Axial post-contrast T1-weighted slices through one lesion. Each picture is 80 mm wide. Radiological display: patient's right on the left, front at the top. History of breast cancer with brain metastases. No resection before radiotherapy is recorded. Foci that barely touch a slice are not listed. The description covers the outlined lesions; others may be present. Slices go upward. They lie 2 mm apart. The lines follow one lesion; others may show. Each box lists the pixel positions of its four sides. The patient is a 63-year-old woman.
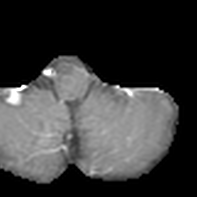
Slice 1: the lesion has no outline here.
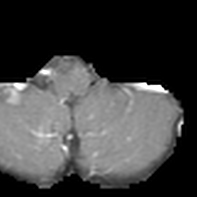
Slice 2: 6 × 5 mm, faint, box left=122, top=100, right=135, bottom=115.
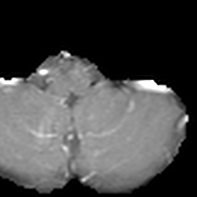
Slice 3: 6 × 5 mm, faint, box left=125, top=100, right=137, bottom=112.
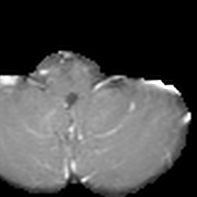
Slice 4: 5 × 4 mm, faint, box left=127, top=100, right=137, bottom=112.
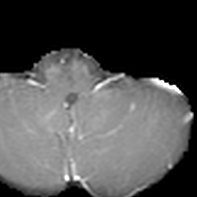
Slice 5: 4 mm, faint, box left=127, top=103, right=137, bottom=112.
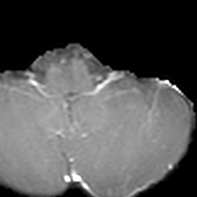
Slice 6: the lesion has no outline here.
There is an enhancing lesion in the left cerebellar hemisphere. It measures 6 × 5 mm in the axial plane and 9 mm in total height, with a volume of 0.14 mL.